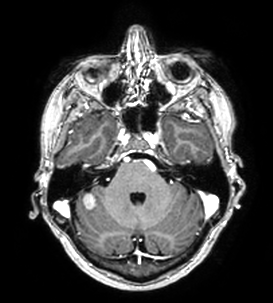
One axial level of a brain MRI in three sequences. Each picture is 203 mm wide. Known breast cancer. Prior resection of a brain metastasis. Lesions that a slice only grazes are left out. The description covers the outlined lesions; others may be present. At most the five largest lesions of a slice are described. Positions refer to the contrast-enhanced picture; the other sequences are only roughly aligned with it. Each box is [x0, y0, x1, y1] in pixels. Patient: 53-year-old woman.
T1-weighted post-gadolinium image.
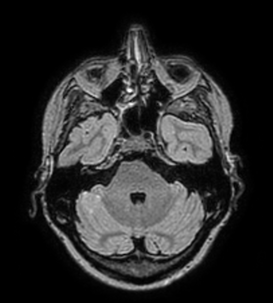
FLAIR image.
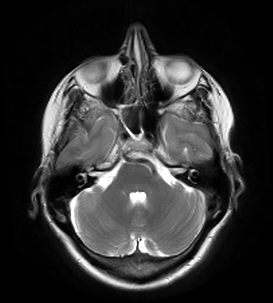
T2-weighted image.
- There is enhancing tissue at the site of surgery in the right cerebellar hemisphere, measuring 14 × 12 mm. Bright T2/FLAIR signal (edema or treatment change) of 20 × 18 mm surrounds it. In the picture: box [82, 193, 97, 210].